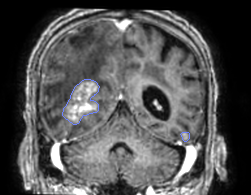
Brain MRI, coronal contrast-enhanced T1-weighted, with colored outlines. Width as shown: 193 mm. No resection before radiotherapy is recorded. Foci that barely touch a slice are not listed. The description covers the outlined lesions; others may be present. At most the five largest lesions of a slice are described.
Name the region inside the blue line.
An enhancing mass, 36 × 24 mm, lies in the right cerebral hemisphere. A metastasis, 7 × 6 mm, lies in the left temporal lobe.